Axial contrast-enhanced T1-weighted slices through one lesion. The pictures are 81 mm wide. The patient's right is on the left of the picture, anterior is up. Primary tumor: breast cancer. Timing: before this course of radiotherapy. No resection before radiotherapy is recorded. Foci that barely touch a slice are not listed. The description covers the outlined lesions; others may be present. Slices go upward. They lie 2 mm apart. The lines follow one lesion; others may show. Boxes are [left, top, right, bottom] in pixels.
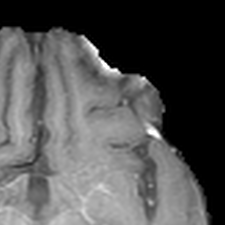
Slice 1: the lesion has no outline here.
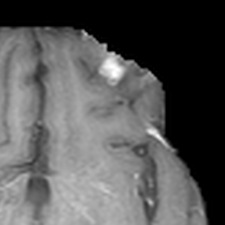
Slice 2: 12 × 10 mm, box [99, 52, 124, 85].
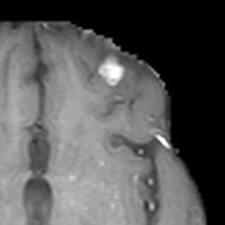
Slice 3: 11 × 9 mm, box [99, 55, 124, 85].
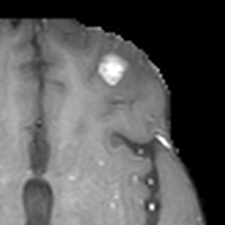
Slice 4: 12 × 10 mm, box [99, 54, 127, 85].
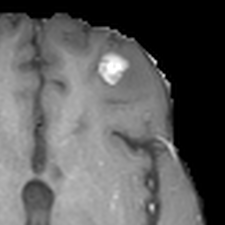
Slice 5: 13 × 11 mm, box [99, 52, 129, 87].
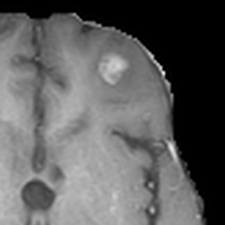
Slice 6: 12 × 11 mm, box [99, 54, 128, 85].
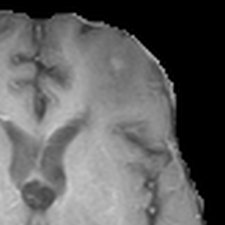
Slice 7: 7 × 5 mm, faint, box [110, 57, 124, 75].
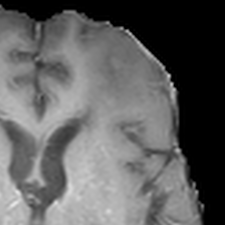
Slice 8: the lesion has no outline here.
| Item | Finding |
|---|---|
| Lesion | metastatic lesion in the left frontal lobe |
| Size | 13 × 11 mm axial, 13 mm high, 0.86 mL |